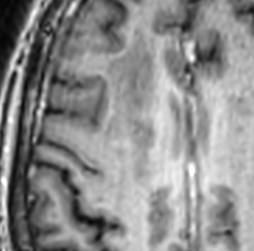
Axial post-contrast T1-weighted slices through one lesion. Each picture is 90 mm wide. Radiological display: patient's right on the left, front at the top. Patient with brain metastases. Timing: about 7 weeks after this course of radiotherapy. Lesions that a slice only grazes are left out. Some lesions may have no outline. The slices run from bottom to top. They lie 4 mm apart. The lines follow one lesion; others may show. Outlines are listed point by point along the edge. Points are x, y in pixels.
Slice 1: the lesion has no outline here.
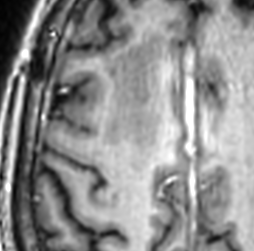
Slice 2: 19 × 16 mm, faint, outline 148,82 164,86 182,104 186,113 178,123 166,129 148,129 139,122 133,96.
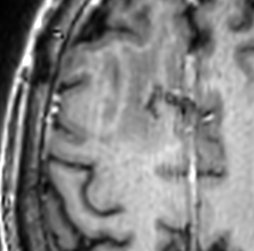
Slice 3: 28 × 23 mm, with a necrotic core, outline 154,63 181,75 192,89 191,123 169,144 152,140 130,116 130,91.
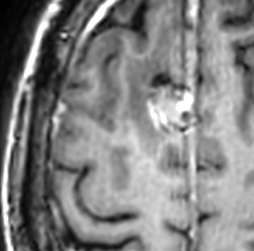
Slice 4: 27 × 23 mm, with a necrotic core, outline 150,68 181,74 192,100 185,129 163,144 145,140 127,115 127,94.
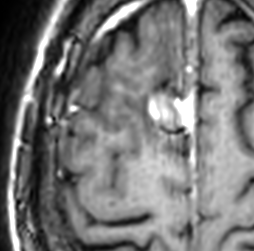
Slice 5: 26 × 24 mm, with a necrotic core, outline 153,71 192,92 192,129 177,144 140,135 127,115 131,89.
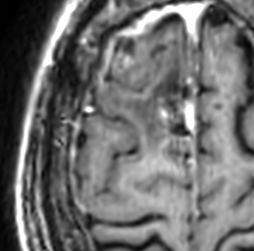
Slice 6: 20 × 18 mm, with a necrotic core, outline 161,85 192,98 194,125 181,141 163,138 142,117 144,99.
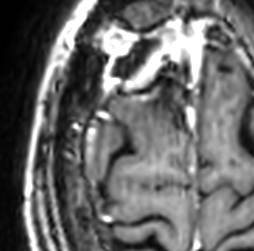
Slice 7: 16 × 10 mm, faint, outline 162,96 190,112 191,126 184,134 174,134 163,123 156,104.
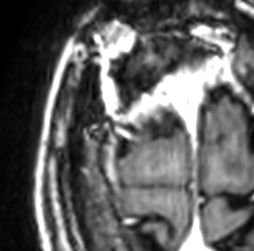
Slice 8: the lesion has no outline here.
- The images show an enhancing mass in the right frontal lobe.
- It measures 28 × 23 mm in the axial plane and 25 mm in total height, with a volume of 7.7 mL.
- About 19% of the lesion is necrotic.